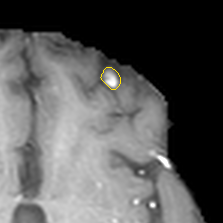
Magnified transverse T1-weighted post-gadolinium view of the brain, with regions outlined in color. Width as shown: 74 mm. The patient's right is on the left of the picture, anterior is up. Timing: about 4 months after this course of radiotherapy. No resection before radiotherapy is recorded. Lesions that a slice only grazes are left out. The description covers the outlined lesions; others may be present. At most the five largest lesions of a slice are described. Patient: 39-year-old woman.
Yellow: tumor.
- An enhancing nodule, 8 × 6 mm, lies at the surface of the left frontal lobe.